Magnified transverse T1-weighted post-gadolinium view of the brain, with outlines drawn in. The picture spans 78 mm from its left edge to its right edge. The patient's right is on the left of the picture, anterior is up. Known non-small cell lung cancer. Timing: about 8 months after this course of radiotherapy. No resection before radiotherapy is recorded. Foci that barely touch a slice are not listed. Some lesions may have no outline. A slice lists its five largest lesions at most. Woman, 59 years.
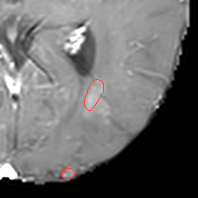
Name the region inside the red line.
A faint lesion at the surface of the left occipital region measures 5 mm. A lesion in the left cerebral hemisphere measures 12 × 6 mm. It is faint on this slice.